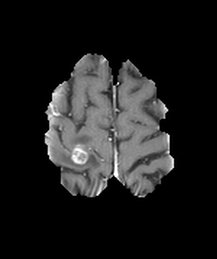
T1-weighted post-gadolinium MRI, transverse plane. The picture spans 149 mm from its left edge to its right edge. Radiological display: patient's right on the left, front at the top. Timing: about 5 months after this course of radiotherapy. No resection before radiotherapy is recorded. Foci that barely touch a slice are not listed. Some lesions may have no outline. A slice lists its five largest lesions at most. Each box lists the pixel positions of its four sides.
- In the right frontoparietal region there is a metastatic lesion, 16 × 12 mm. A necrotic, non-enhancing core lies within it. Location in the picture: box left=71, top=142, right=89, bottom=164.